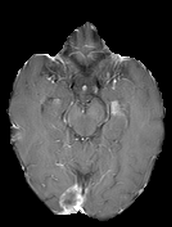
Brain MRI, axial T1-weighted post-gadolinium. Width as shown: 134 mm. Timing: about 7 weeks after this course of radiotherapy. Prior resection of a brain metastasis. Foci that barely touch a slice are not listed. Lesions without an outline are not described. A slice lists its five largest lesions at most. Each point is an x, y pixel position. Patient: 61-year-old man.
- Enhancing tissue at the operated site near the tentorium on the right measures 23 × 20 mm. Its center does not enhance. Position: (71, 198).